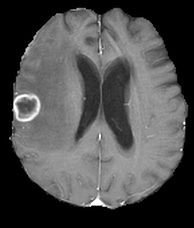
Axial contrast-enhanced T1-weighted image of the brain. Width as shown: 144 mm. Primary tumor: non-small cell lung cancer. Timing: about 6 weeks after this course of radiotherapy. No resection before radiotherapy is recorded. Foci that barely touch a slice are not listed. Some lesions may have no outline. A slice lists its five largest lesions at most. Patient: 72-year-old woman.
Findings: There is an enhancing mass in the right frontoparietal region, measuring 25 × 21 mm. Its center does not enhance, in keeping with necrosis.
Impression: Metastasis in the right frontoparietal region.